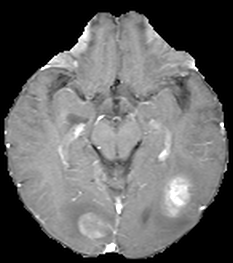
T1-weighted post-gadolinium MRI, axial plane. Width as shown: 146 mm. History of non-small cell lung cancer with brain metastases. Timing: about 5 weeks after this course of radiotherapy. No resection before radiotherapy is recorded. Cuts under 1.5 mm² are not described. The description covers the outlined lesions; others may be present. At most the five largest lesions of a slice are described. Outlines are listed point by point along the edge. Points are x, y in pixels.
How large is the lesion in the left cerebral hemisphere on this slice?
About 27 × 19 mm.
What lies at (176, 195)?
In the left cerebral hemisphere there is an enhancing lesion, 27 × 19 mm.